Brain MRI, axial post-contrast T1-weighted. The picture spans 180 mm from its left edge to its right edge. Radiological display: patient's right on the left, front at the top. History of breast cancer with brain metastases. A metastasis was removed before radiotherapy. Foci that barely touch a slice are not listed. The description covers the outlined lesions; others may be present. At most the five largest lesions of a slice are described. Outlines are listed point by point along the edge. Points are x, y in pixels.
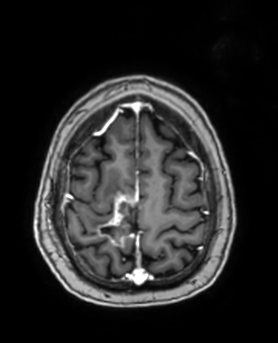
Findings: There is enhancing tissue at the operated site over the right frontoparietal region, measuring 36 mm long and up to 6 mm thick. In the picture: outline (119, 193) (126, 194) (134, 199) (134, 205) (123, 202) (119, 209) (119, 211) (123, 214) (123, 219) (120, 225) (118, 227) (112, 225) (104, 227) (100, 230) (100, 231) (104, 234) (110, 235) (118, 243) (120, 242) (120, 237) (124, 236) (127, 244) (125, 248) (115, 247) (105, 238) (97, 236) (97, 226) (108, 222) (112, 218) (114, 214) (114, 199).
Impression: Enhancing tissue at the site of surgery over the right frontoparietal region.